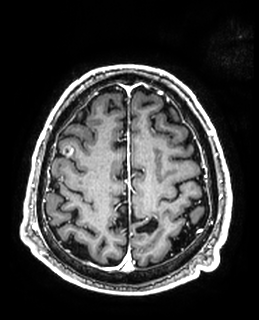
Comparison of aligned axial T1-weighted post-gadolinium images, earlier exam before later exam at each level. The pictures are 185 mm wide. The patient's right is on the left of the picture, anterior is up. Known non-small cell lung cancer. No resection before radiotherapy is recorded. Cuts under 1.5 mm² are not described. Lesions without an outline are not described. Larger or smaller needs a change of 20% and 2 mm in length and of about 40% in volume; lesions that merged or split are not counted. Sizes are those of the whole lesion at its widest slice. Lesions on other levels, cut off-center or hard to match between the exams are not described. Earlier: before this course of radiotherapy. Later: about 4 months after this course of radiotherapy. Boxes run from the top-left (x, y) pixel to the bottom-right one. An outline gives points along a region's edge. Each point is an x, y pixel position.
Level 1, earlier: lesion in the right frontal lobe, 10 mm, outline 66,143 77,149 72,159 64,156 60,150.
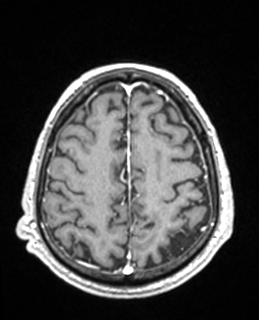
Level 1, later: the lesion in the right frontal lobe is smaller: 3 mm, previously 10 mm (volume 0.43 to 0.02 mL), box (70, 149) to (74, 153).
Findings: Outlined metastases on the whole exam: one earlier, one now. Their volume is 0.02 mL, previously 0.43 mL. Among the lesions described: one smaller.
Impression: Smaller lesion in the right frontal lobe.